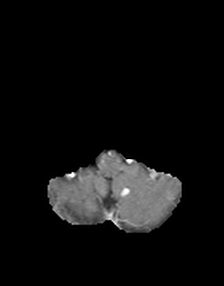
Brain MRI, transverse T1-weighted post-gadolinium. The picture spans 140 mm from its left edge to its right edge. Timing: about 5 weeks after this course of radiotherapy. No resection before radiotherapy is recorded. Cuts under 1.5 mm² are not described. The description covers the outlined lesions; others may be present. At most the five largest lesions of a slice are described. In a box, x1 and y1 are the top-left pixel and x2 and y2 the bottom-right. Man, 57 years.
- An enhancing nodule in the left medial cerebellum measures 8 × 6 mm. Location in the picture: box x1=119 y1=187 x2=131 y2=198.